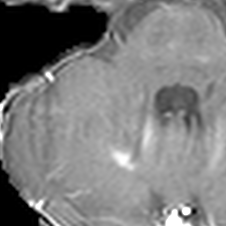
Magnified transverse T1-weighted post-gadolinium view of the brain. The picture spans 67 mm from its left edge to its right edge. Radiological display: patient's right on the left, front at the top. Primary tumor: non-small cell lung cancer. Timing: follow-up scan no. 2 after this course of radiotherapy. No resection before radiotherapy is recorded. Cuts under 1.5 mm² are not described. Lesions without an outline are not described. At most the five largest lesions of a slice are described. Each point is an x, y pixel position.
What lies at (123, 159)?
An enhancing metastasis in the right cerebellar hemisphere measures 10 × 6 mm.
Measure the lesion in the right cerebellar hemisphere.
About 10 × 6 mm.